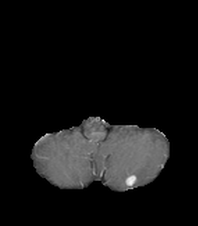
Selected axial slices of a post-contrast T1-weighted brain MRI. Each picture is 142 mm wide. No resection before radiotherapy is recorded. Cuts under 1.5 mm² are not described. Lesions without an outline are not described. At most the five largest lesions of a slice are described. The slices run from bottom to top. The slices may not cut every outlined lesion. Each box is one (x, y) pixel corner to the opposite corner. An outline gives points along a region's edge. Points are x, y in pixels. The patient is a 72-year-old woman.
Slice 1: Enhancing lesion in the left cerebellar hemisphere, 10 × 8 mm.
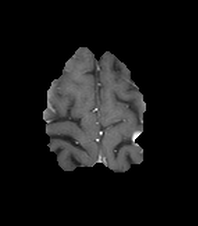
Slice 2: Metastasis in the left frontoparietal region, 12 × 7 mm.
Findings: The exam shows two outlined metastases, 0.86 mL in all. The largest by volume lies in the left cerebellar hemisphere and measures 10 × 8 mm. Supratentorial: one; infratentorial: one.
Impression: Multiple brain metastases.